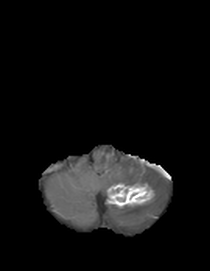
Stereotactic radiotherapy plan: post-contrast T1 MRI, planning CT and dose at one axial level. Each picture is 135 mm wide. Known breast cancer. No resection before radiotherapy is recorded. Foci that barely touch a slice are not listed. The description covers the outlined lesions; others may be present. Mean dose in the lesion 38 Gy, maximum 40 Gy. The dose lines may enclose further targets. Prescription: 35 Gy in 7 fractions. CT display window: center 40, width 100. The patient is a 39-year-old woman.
In the left cerebellar hemisphere there is an enhancing metastasis, 32 × 19 mm. It is partly non-enhancing, probably from necrosis.
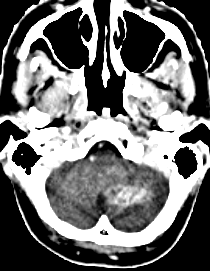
Planning CT at the same level.
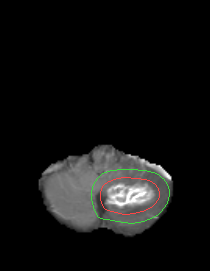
MRI with isodose lines: the red line is the prescription dose and the green line half of it.
Findings: The prescription line encloses all or nearly all of the lesion on this slice. The prescription dose covers 100% of the lesion's volume. The half-dose line encloses 50 × 36 mm on this slice.